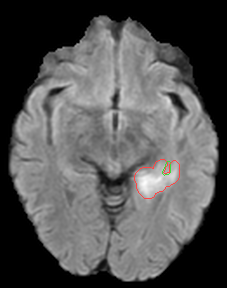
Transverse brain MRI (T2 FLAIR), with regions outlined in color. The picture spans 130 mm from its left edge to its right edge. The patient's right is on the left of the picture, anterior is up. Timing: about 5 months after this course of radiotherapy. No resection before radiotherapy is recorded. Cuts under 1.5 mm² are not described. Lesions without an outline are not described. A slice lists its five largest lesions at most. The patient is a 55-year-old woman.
Green: tumor; red: edema.
A lesion, 8 × 4 mm, lies in the left cerebral hemisphere. Surrounding edema measures 28 × 18 mm on this slice.